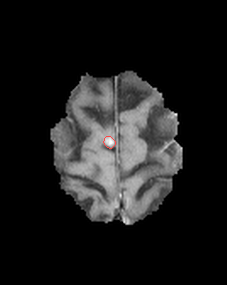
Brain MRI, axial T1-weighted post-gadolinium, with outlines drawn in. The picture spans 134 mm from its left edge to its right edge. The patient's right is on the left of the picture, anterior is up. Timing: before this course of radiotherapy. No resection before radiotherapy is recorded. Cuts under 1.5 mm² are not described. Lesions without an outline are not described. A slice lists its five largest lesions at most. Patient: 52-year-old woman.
Red: tumor.
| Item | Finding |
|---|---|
| Lesion 1 | enhancing lesion at the surface of the paramedian frontal region, 7 × 6 mm |